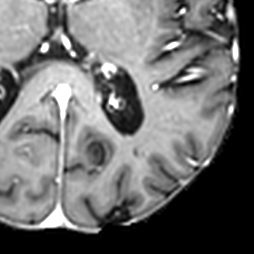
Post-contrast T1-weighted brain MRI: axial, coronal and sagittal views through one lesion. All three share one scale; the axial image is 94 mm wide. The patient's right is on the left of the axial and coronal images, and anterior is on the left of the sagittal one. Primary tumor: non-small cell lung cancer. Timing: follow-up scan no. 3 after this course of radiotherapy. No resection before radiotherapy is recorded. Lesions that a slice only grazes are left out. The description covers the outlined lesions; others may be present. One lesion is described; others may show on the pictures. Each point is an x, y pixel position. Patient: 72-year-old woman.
Axial: 13 × 11 mm, faint, (96, 154).
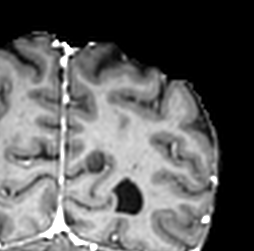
Coronal: 10 × 9 mm, faint, (95, 162).
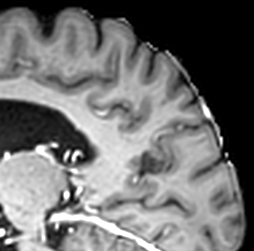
Sagittal: 12 × 8 mm, faint, (149, 163).
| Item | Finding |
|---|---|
| Lesion | largely necrotic lesion in the left parieto-occipital region |
| Size | 13 × 11 mm axial, 8 mm high, 0.54 mL |
| Necrotic core | 52% |